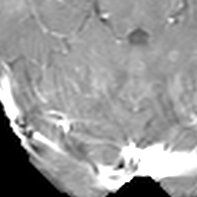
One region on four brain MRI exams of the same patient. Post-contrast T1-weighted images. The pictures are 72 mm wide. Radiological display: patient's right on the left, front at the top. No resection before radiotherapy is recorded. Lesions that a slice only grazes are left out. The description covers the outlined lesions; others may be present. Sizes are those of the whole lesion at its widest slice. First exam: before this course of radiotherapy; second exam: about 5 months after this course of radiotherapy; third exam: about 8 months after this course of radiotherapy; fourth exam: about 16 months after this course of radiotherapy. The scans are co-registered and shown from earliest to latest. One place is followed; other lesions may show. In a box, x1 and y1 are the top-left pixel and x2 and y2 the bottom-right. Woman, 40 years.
First exam: no lesion outlined at this place.
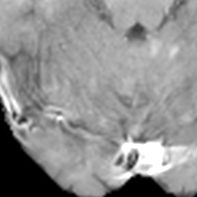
Second exam: 7 × 4 mm, 0.10 mL, faint, box x1=149 y1=40 x2=162 y2=54.
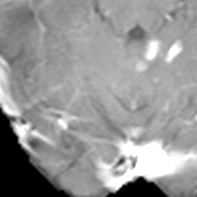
Third exam: 13 × 6 mm, 0.25 mL, box x1=138 y1=40 x2=160 y2=70.
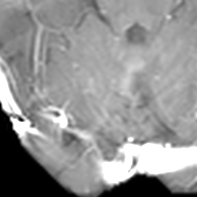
Fourth exam: no lesion outlined at this place.
- Target: a metastasis in the left posterior fossa.
- On the second exam, it is new, measuring 7 mm.
- On the third exam, it is larger: 13 mm, previously 7 mm (volume 0.10 to 0.25 mL).
- On the fourth exam, it is no longer outlined (previously 13 mm).